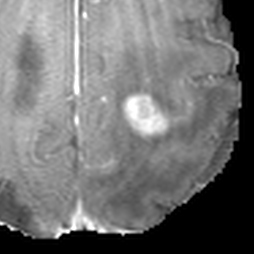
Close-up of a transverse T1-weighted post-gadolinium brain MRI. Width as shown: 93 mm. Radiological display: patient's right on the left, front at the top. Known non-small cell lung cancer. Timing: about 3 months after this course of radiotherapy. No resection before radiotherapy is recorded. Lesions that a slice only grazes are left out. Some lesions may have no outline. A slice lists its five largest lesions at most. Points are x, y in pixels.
- A metastasis in the left frontoparietal region measures 22 × 15 mm. Location in the picture: (142, 112).